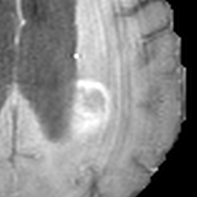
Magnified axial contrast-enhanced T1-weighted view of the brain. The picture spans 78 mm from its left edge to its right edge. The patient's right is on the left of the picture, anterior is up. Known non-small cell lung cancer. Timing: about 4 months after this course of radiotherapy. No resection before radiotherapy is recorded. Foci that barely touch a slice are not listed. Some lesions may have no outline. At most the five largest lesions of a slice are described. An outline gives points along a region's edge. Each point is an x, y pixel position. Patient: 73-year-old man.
Findings: There is a ring-enhancing metastasis in the left frontoparietal region, measuring 26 × 17 mm. A necrotic, non-enhancing core lies within it. Location in the picture: outline (87, 77) (101, 81) (110, 90) (113, 112) (105, 130) (77, 141) (72, 136) (77, 82).
Impression: Ring-enhancing lesion in the left frontoparietal region.